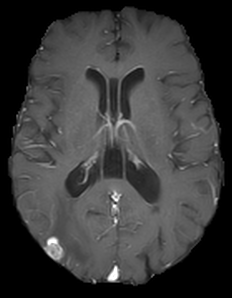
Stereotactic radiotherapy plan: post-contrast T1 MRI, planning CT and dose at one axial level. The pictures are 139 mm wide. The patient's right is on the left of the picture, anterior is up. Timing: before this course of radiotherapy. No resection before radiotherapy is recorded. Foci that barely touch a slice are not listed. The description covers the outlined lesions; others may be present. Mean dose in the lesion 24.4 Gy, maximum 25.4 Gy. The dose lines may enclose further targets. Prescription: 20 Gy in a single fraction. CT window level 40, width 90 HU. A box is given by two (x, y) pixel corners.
There is an enhancing lesion in the right parieto-occipital region, measuring 17 × 12 mm. Location in the picture: box (44, 234)-(65, 261).
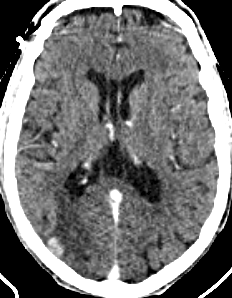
Planning CT at the same level.
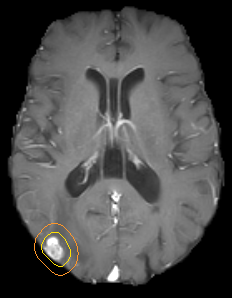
MRI with isodose lines: the yellow line is the prescription dose and the orange line half of it.
Findings: On this slice all or nearly all of the lesion lies inside the prescription line. The prescription dose covers 100% of the lesion's volume. The half-dose line encloses 31 × 25 mm on this slice.